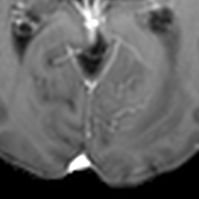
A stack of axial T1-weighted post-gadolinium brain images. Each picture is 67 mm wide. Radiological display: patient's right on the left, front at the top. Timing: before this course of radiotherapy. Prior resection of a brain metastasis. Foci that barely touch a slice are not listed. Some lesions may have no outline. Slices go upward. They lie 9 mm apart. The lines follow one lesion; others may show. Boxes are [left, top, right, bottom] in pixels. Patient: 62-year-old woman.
Slice 1: the lesion has no outline here.
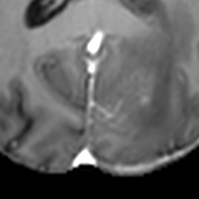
Slice 2: 14 × 12 mm, faint, box [120, 67, 159, 108].
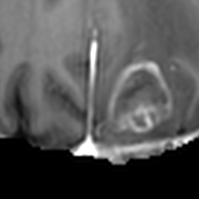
Slice 3: 27 × 21 mm, with a non-enhancing core, box [108, 61, 174, 132].
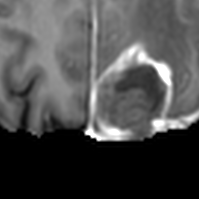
Slice 4: 37 × 28 mm, with a non-enhancing core, box [88, 38, 178, 141].
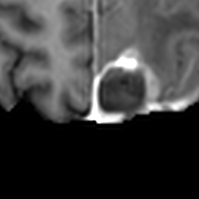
Slice 5: 29 × 24 mm, with a non-enhancing core, box [85, 46, 162, 123].
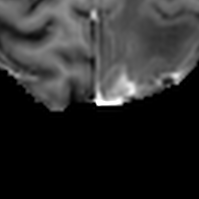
Slice 6: 16 × 13 mm, box [96, 64, 138, 106].
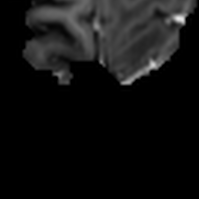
Slice 7: the lesion has no outline here.
- There is enhancing tissue at the site of surgery in the left parieto-occipital region.
- It measures 37 × 28 mm in the axial plane and 43 mm in total height, with a volume of 15 mL.